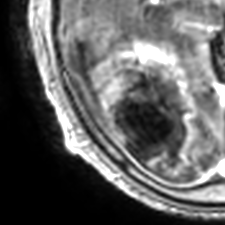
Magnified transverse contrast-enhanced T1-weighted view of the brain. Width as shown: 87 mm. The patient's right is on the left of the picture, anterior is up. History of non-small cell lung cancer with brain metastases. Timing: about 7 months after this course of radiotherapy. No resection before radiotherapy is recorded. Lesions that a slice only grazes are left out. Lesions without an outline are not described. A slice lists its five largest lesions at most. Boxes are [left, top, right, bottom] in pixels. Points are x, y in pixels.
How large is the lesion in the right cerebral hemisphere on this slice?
About 56 × 37 mm.
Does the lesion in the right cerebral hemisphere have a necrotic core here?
Yes, a necrotic core is outlined in it.
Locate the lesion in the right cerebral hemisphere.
Box [92, 38, 198, 177].